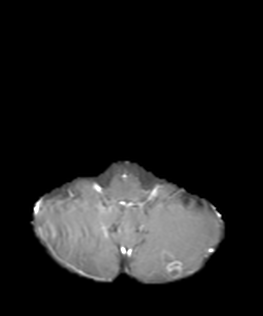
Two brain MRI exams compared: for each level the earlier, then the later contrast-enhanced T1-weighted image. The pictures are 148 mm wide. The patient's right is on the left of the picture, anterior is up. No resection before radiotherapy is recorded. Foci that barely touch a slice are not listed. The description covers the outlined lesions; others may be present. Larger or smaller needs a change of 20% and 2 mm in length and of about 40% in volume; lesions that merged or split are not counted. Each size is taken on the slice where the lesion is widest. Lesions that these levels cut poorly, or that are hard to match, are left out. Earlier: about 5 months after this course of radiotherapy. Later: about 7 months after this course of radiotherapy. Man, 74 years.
Level 1, earlier: lesion in the left cerebellar hemisphere, 18 mm, faint.
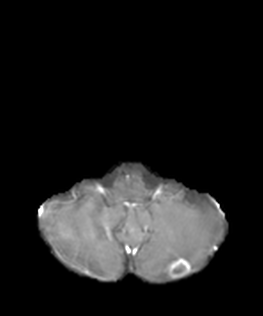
Level 1, later: the lesion in the left cerebellar hemisphere measures 13 mm, previously 18 mm (volume 1.1 to 0.93 mL).
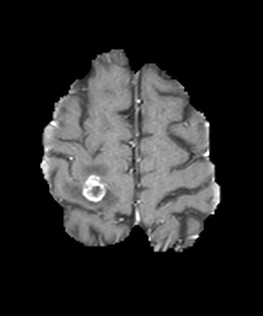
Level 2, earlier: lesion in the right frontoparietal region, 18 mm.
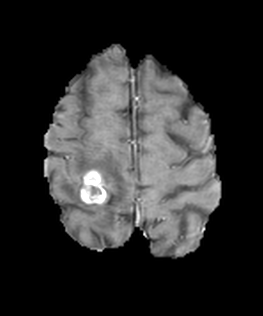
Level 2, later: the lesion in the right frontoparietal region measures 21 mm against 18 mm before (volume 2.2 to 2.7 mL).
Findings: Lesions described: two.